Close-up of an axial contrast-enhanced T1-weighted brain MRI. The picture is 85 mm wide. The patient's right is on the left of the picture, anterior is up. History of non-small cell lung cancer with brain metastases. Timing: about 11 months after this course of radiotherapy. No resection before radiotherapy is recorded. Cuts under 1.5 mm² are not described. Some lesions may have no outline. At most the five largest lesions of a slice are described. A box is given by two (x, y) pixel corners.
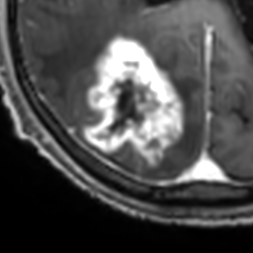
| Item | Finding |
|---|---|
| Lesion 1 | enhancing lesion in the right cerebral hemisphere, 46 × 36 mm, necrotic center; box (82, 35)-(183, 167) |